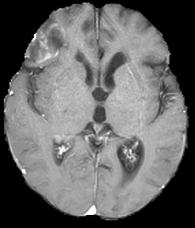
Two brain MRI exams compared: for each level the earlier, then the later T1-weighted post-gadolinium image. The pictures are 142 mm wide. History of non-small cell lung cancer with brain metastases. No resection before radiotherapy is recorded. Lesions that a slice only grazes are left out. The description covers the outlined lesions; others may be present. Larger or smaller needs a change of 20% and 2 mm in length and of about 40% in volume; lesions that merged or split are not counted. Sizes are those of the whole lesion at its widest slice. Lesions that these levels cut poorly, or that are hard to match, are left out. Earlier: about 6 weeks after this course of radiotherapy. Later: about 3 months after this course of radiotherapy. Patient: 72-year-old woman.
Level 1, earlier: lesion in the right frontal lobe, 40 mm, faint.
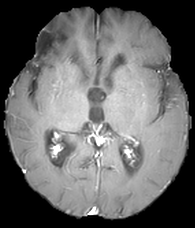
Level 1, later: the lesion in the right frontal lobe is smaller: 23 mm, previously 40 mm.
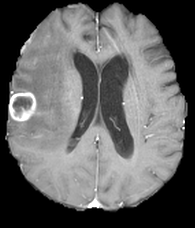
Level 2, earlier: lesion in the right frontoparietal region, 25 mm.
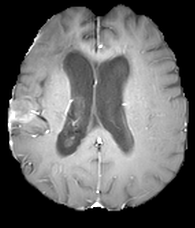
Level 2, later: the lesion in the right frontoparietal region measures 24 mm, previously 25 mm (volume 7.3 to 4.8 mL).
- Among the lesions described: one smaller.